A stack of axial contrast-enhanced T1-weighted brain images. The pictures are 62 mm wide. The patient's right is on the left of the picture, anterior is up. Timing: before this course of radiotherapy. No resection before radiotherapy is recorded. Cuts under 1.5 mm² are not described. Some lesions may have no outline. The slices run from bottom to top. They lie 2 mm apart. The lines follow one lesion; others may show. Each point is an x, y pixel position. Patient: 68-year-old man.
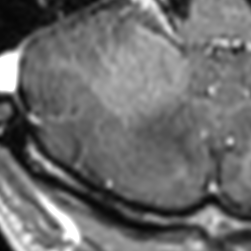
Slice 1: the lesion has no outline here.
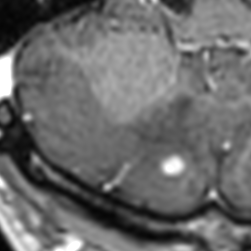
Slice 2: 7 × 6 mm, (172, 166).
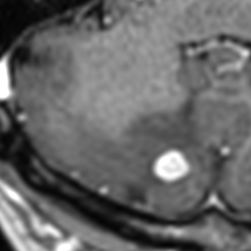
Slice 3: 10 × 9 mm, (171, 165).
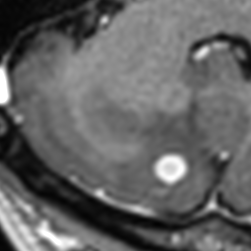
Slice 4: 9 × 8 mm, (171, 167).
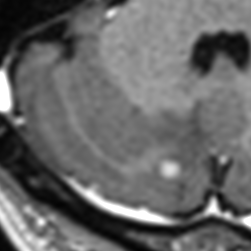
Slice 5: 6 × 6 mm, (170, 170).
Findings: There is a metastasis in the right cerebellar hemisphere. Overall size: 10 × 9 mm axially, 8 mm craniocaudally; volume 0.33 mL.